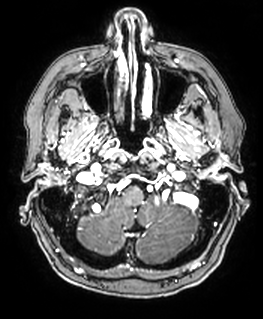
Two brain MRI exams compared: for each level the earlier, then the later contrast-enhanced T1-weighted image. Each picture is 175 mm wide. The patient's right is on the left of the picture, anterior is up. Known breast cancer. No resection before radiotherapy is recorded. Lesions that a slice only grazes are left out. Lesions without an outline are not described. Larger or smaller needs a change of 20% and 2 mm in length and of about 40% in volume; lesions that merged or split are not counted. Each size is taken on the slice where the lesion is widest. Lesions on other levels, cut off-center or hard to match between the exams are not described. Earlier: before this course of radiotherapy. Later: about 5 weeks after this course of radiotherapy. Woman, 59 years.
Level 1, earlier: lesion at the surface of the left cerebellar hemisphere, 10 mm.
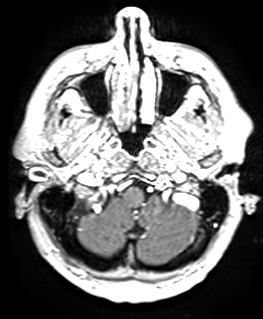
Level 1, later: the lesion at the surface of the left cerebellar hemisphere measures 10 mm, previously 10 mm (volume 0.43 to 0.11 mL).
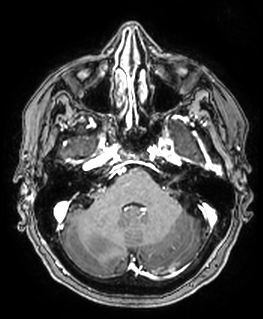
Level 2, earlier: lesion in the left cerebellar hemisphere, 20 mm.
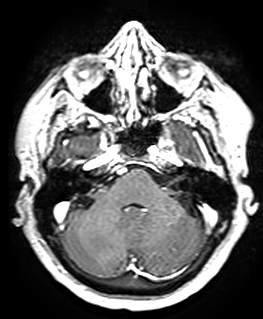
Level 2, later: the lesion in the left cerebellar hemisphere is no longer outlined (previously 20 mm).
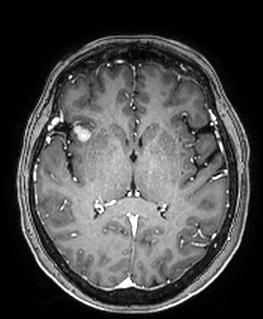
Level 3, earlier: lesion in the right fronto-insular region, 16 mm.
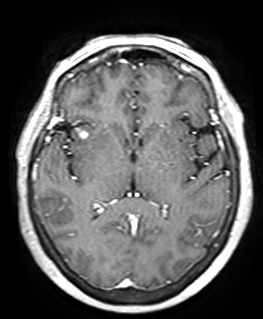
Level 3, later: the lesion in the right fronto-insular region decreased from 16 to 12 mm (volume 0.78 to 0.32 mL).
Findings: Outlined metastases on the whole exam: three earlier, two now. Their total volume went from 1.8 to 0.43 mL. Among the lesions described: one smaller and one no longer outlined.